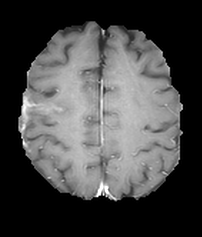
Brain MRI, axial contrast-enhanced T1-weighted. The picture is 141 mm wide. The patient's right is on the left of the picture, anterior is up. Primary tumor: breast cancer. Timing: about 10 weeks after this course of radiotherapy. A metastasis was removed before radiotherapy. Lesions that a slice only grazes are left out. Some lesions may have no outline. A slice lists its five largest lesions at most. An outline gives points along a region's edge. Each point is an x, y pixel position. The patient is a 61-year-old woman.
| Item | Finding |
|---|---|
| Lesion 1 | outlined tissue at the site of surgery over the right frontoparietal region, 24 mm long and up to 8 mm thick, faint; outline 39,101 45,101 48,103 52,103 56,101 63,111 61,113 44,114 36,113 30,109 30,103 36,103 |